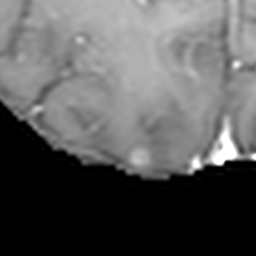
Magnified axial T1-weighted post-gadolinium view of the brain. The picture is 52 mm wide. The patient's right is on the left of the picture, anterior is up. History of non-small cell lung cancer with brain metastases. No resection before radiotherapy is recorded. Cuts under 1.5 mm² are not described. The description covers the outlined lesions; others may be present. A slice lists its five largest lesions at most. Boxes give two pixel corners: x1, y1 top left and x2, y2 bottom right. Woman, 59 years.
A lesion at the surface of the right parieto-occipital region measures 5 × 4 mm. Its enhancement is faint at this level. In the picture: box x1=130 y1=145 x2=150 y2=170.